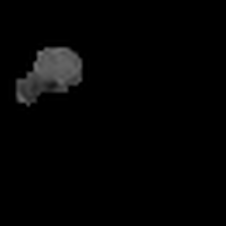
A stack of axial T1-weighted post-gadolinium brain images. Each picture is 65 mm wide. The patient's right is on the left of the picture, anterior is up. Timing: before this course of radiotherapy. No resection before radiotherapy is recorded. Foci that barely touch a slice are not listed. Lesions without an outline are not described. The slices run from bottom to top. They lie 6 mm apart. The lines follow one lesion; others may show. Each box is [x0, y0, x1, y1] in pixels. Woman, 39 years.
Slice 1: the lesion has no outline here.
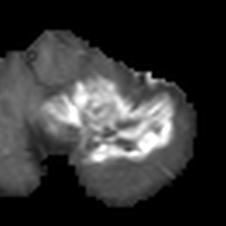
Slice 2: 40 × 26 mm, box [40, 75, 176, 166].
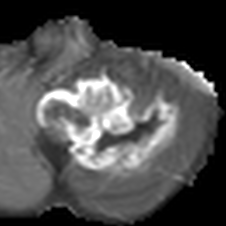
Slice 3: 43 × 30 mm, with a necrotic core, box [33, 70, 180, 176].
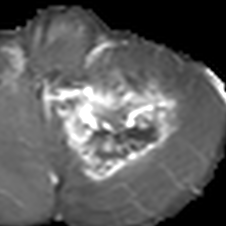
Slice 4: 41 × 33 mm, with a necrotic core, box [44, 69, 180, 180].
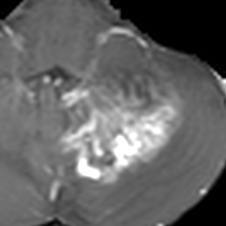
Slice 5: 39 × 30 mm, box [58, 71, 185, 187].
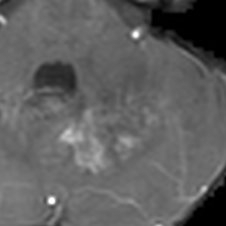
Slice 6: 32 × 17 mm, faint, box [61, 89, 162, 173].
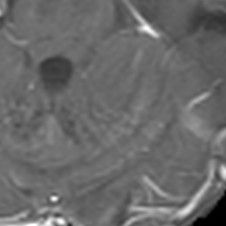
Slice 7: the lesion has no outline here.
- The images show a metastasis in the left cerebellar hemisphere.
- It measures 43 × 30 mm in the axial plane and 34 mm in total height, with a volume of 22 mL.
- About 5% of the lesion is necrotic.